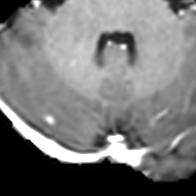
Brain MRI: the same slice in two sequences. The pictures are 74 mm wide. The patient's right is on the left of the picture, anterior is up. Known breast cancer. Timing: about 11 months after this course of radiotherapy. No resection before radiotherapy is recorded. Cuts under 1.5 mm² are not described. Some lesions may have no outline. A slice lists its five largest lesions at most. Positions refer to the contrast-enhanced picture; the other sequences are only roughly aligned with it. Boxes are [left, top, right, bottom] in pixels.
T1-weighted post-gadolinium image.
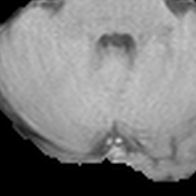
Pre-contrast T1-weighted image.
An enhancing metastasis near the tentorium on the right measures 7 × 5 mm. Location in the picture: box [41, 113, 58, 126].